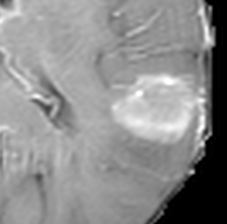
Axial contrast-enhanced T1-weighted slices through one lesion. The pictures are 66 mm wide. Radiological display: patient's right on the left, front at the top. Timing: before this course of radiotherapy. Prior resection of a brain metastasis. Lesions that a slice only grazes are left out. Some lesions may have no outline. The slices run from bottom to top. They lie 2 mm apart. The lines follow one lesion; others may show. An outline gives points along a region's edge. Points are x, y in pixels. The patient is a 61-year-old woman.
Slice 1: the lesion has no outline here.
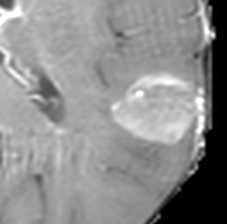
Slice 2: 15 × 7 mm, outline 145,71 175,74 184,82 184,88 173,92 157,85 150,85 139,93 133,87 133,79.
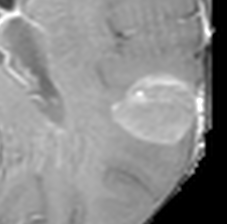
Slice 3: 19 × 9 mm, faint, outline 145,71 173,71 182,83 172,92 153,92 136,105 127,105 118,93.
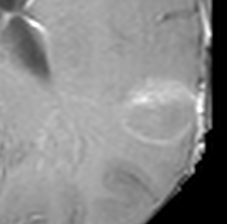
Slice 4: 19 × 9 mm, faint, outline 148,77 180,77 189,93 174,107 131,110 122,96.
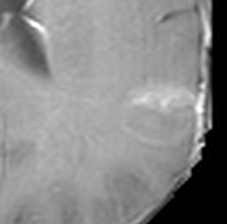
Slice 5: 18 × 9 mm, faint, outline 141,84 177,84 189,97 170,113 135,109 125,97.
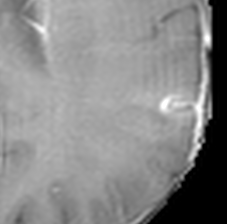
Slice 6: 9 × 8 mm, outline 171,90 184,99 185,106 176,116 165,119 157,111 157,103.
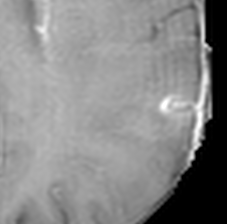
Slice 7: 9 × 7 mm, outline 162,95 176,95 185,103 173,119 162,119 154,112 154,102.
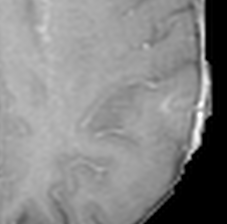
Slice 8: 7 × 6 mm, faint, outline 168,92 175,93 181,100 180,109 171,117 160,106 161,99.
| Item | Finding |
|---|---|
| Lesion | enhancing tissue at the site of surgery in the left parietal lobe |
| Size | 19 × 9 mm axial, 14 mm high, 1.1 mL |